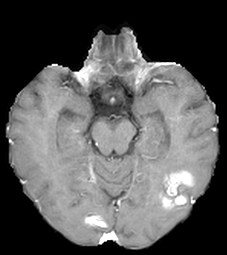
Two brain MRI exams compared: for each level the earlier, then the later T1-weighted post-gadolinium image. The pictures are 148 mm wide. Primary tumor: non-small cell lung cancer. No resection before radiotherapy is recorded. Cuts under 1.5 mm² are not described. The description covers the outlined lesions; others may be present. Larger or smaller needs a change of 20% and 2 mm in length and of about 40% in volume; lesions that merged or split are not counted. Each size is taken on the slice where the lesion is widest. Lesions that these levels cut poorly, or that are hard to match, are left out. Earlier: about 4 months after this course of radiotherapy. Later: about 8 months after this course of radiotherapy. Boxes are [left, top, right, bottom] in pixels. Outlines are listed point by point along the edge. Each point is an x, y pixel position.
Level 1, earlier: lesion in the left cerebral hemisphere, 17 mm, box [165, 176, 185, 199].
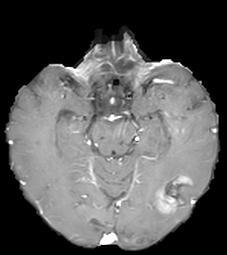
Level 1, later: the lesion in the left cerebral hemisphere is larger: 24 mm, previously 17 mm, outline 166,179 170,180 164,187 159,197 159,205 161,209 158,210 154,206 154,198 159,186.
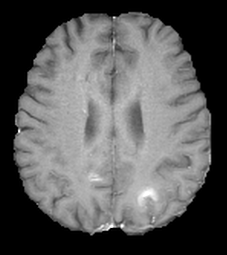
Level 2, earlier: no outline yet at the place of the later lesion.
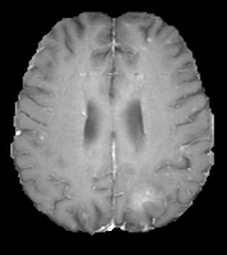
Level 2, later: the lesion in the right parieto-occipital region was not there before and measures 8 mm, box [81, 211, 92, 220].
Among the lesions described: one larger and one new.